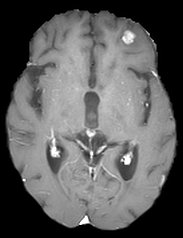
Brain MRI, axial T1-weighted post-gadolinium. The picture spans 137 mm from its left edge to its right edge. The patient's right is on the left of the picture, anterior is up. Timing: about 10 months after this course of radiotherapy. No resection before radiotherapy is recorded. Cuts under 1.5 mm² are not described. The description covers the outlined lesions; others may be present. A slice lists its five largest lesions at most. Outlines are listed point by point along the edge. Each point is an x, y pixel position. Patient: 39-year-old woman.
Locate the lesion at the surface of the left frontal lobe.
Outline 126,32 131,32 134,34 134,38 131,43 126,43 123,40.
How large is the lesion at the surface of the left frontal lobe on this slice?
About 9 × 9 mm.
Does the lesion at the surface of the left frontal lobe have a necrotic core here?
No necrotic core is outlined in it.